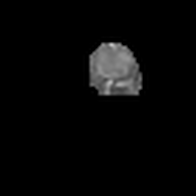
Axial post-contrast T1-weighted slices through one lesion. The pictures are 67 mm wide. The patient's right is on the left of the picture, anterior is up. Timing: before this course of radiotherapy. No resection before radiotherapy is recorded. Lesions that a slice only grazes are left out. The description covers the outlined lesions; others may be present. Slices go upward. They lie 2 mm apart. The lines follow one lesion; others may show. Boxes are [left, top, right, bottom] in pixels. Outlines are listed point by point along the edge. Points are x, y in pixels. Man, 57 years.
Slice 1: the lesion has no outline here.
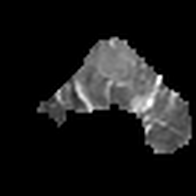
Slice 2: 9 × 7 mm, outline 135,95 152,95 154,97 153,107 144,113 133,112 130,108 130,100.
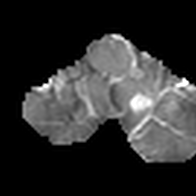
Slice 3: 9 × 7 mm, outline 138,92 152,98 154,105 135,113 130,108 130,100.
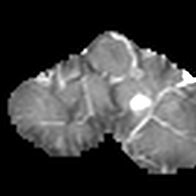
Slice 4: 9 × 7 mm, outline 138,92 148,96 154,104 147,110 135,113 126,103.
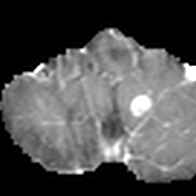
Slice 5: 10 × 9 mm, outline 141,92 149,95 154,105 142,118 135,119 127,107 131,98.
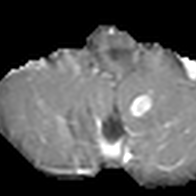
Slice 6: 9 × 7 mm, outline 138,95 148,96 155,105 145,115 132,116 130,103.
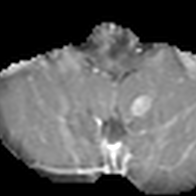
Slice 7: 8 × 6 mm, outline 141,95 151,98 152,103 141,116 135,116 131,113 130,106 133,100.
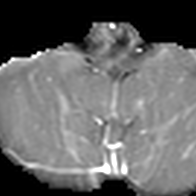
Slice 8: 4 mm, faint, box [136, 98, 145, 110].
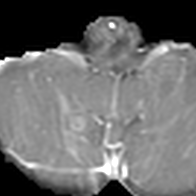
Slice 9: the lesion has no outline here.
There is an enhancing nodule in the left medial cerebellum. Overall size: 10 × 9 mm axially, 14 mm craniocaudally; volume 0.53 mL.